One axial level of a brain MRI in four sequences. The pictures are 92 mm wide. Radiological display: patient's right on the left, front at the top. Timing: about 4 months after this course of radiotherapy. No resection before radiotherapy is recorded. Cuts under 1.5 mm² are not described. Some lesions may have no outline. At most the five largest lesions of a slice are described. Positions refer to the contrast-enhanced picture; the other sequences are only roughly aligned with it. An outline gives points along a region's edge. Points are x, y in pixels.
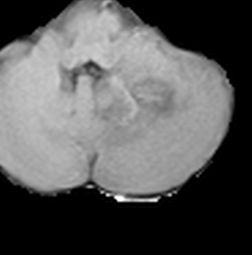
Pre-contrast T1-weighted image.
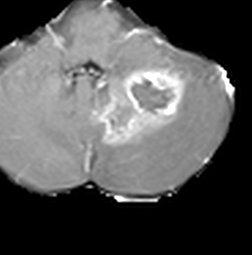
Post-contrast T1-weighted image.
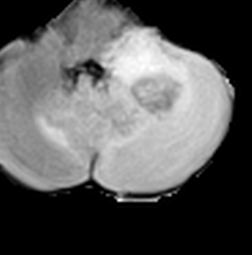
FLAIR image.
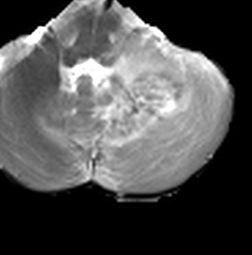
T2-weighted image.
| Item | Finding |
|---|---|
| Lesion 1 | enhancing mass in the left cerebellar hemisphere, 39 × 26 mm, partly non-enhancing, edema 71 × 60 mm; outline 148,62 173,65 188,77 180,116 138,144 110,147 88,111 108,96 112,79 |